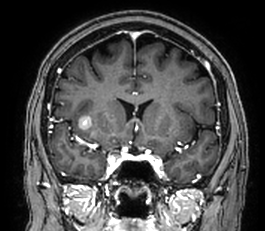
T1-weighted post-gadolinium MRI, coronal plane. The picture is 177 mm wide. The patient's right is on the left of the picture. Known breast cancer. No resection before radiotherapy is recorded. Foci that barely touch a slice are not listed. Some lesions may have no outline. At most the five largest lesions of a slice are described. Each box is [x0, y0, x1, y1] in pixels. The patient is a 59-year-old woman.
{"lesion 1": "metastasis in the right fronto-insular region, 13 × 11 mm; box [76, 115, 94, 131]"}